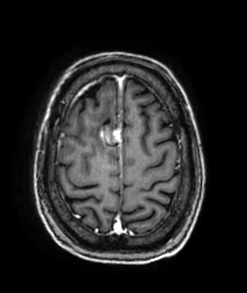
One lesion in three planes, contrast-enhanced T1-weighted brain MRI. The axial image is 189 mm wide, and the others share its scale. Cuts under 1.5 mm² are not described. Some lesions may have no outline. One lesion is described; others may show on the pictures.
Axial: 28 × 24 mm, faint.
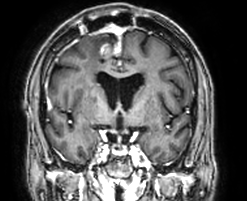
Coronal: 28 × 24 mm, faint.
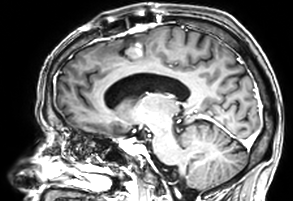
Sagittal: 29 × 26 mm, faint.
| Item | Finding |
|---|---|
| Lesion | enhancing metastasis in the right frontal lobe |
| Size | 28 × 24 mm axial, 25 mm high, 7.7 mL |
| Necrotic core | 19% |